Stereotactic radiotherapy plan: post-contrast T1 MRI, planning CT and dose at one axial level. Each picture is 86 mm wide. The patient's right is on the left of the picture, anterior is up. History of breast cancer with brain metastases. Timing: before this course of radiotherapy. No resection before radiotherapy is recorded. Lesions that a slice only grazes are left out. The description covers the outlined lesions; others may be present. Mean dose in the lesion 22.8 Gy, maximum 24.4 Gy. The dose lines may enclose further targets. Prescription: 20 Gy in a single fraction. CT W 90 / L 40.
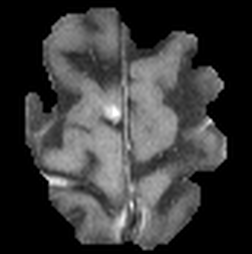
At the surface of the paramedian frontal region there is an enhancing nodule, 9 × 8 mm.
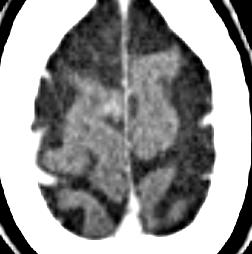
Planning CT at the same level.
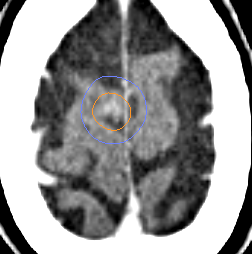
CT with isodose lines: the orange line is the prescription dose and the blue line half of it.
Findings: The prescription line encloses all or nearly all of the lesion on this slice. The prescription dose covers 87% of the lesion's volume. The half-dose line encloses 23 × 22 mm on this slice.